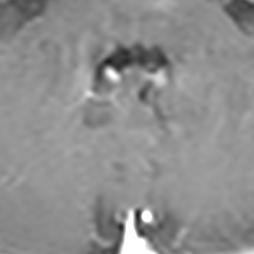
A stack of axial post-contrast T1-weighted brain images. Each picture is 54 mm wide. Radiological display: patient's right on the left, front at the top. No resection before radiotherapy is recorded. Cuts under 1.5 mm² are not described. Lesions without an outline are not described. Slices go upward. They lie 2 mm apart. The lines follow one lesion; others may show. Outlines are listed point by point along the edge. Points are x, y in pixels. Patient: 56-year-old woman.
Slice 1: the lesion has no outline here.
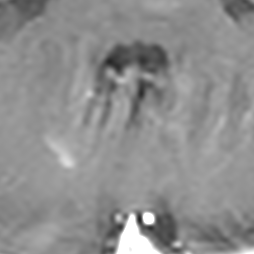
Slice 2: 9 × 4 mm, faint, outline 48,139 64,145 77,158 78,165 73,171 66,172 56,163 45,146.
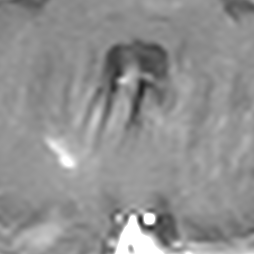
Slice 3: 9 × 5 mm, outline 48,139 63,140 65,146 77,154 77,171 61,172 55,166 54,157 45,146.
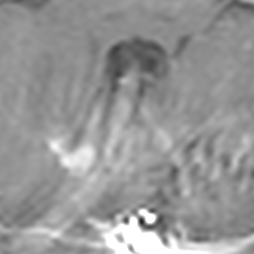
Slice 4: 12 × 8 mm, outline 48,139 63,140 69,150 84,143 92,145 97,160 91,172 84,177 68,175 46,152.
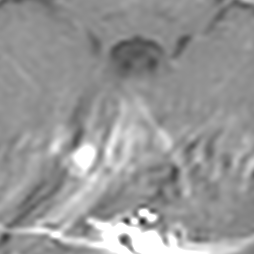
Slice 5: 7 × 6 mm, outline 83,140 97,145 98,160 80,173 69,154.
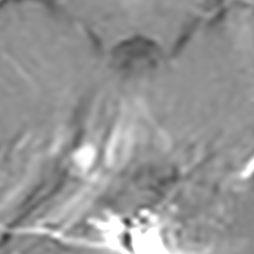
Slice 6: 6 × 5 mm, outline 90,142 98,147 98,160 83,172 71,152.
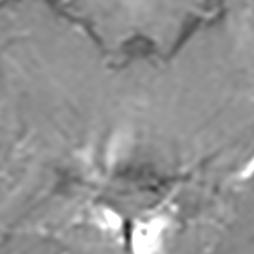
Slice 7: 6 × 5 mm, faint, outline 89,140 93,166 84,168 71,152.
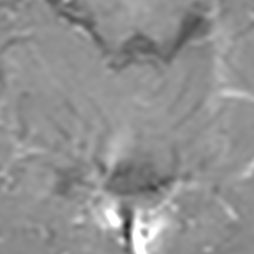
Slice 8: the lesion has no outline here.
There is an enhancing metastasis in the right cerebellar hemisphere. Overall size: 12 × 8 mm axially, 13 mm craniocaudally; volume 0.37 mL.